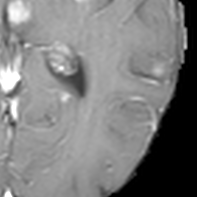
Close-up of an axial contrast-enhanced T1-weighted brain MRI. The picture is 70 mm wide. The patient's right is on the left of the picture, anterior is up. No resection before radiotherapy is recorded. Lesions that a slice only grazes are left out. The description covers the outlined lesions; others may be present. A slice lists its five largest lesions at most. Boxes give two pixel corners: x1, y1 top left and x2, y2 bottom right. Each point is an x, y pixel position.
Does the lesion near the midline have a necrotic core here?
No necrotic core is outlined in it.
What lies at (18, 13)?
Near the midline there is an enhancing lesion, 10 × 9 mm in the part shown.